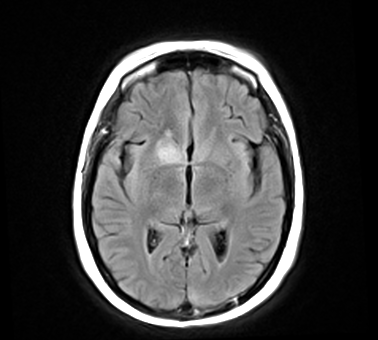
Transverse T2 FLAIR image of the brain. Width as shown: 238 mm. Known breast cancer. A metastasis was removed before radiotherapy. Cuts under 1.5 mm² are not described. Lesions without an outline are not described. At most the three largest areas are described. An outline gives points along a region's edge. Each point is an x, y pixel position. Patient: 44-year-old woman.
A lesion of 13 × 13 mm in the right cerebral hemisphere has surrounding bright signal, in keeping with edema, over 24 × 21 mm. Extent of the bright signal: outline 167,133 171,133 171,139 180,148 182,146 186,147 186,165 172,165 176,158 176,153 170,146 163,146 159,150 157,153 157,159 160,160 162,165 157,163 154,157 155,146 157,141 164,138.